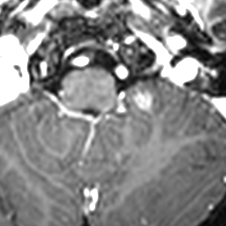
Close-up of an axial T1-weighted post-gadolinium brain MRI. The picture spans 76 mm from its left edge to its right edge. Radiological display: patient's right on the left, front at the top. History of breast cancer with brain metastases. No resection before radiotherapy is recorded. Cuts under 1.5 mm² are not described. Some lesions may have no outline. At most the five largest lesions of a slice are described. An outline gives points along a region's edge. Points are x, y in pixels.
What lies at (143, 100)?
At the surface of the left cerebellar hemisphere there is an enhancing lesion, 9 × 8 mm.
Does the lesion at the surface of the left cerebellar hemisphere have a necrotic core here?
No necrotic core is outlined in it.